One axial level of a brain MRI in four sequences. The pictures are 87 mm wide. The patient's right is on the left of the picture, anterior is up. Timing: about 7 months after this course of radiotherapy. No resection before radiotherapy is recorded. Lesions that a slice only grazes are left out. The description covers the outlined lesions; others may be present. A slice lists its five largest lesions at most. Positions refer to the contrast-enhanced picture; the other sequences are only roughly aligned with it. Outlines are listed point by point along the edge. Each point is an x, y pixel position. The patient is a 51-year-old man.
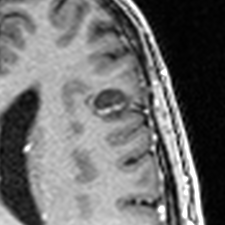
Contrast-enhanced T1-weighted image.
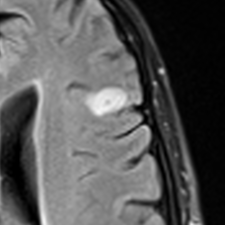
T2 FLAIR image.
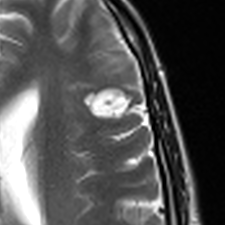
T2-weighted image.
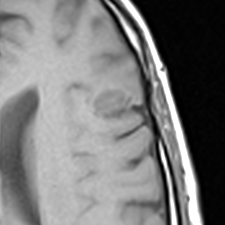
Unenhanced T1-weighted image.
- A largely non-enhancing lesion in the left frontal lobe measures 13 × 10 mm. T2/FLAIR-bright signal around it, in keeping with edema, spans 19 × 13 mm. In the picture: outline 103,91 121,94 126,110 117,115 98,115 98,109 91,101.